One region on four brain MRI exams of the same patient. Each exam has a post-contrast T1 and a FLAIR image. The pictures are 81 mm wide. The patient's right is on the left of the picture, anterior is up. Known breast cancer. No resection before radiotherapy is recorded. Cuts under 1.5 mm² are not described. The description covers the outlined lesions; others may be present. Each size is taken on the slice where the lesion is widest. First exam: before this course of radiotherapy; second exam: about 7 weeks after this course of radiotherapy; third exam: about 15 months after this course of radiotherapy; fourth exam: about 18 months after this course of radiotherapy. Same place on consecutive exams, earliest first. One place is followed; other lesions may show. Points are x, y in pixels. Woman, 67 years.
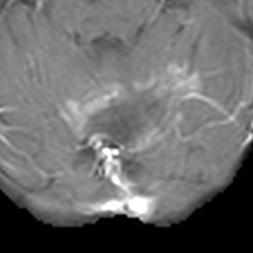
First exam: 46 × 24 mm, 7.9 mL, faint, (127, 113).
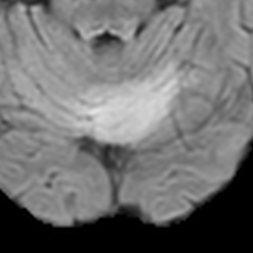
First exam, FLAIR: no edema outlined at this level.
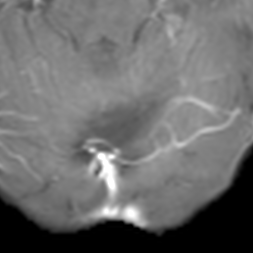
Second exam: 42 × 21 mm, 6.9 mL, faint, (131, 114).
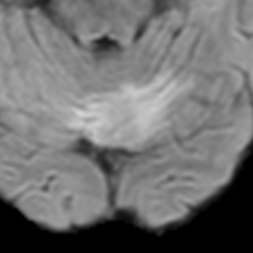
Second exam, FLAIR: no edema outlined at this level.
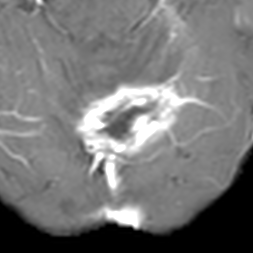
Third exam: 42 × 29 mm, 9.9 mL, (125, 120).
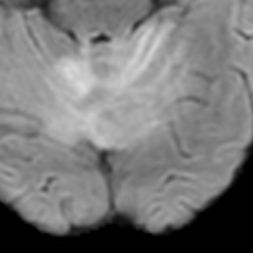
Third exam, FLAIR: edema 55 × 26 mm at this level, 30 mL in all.
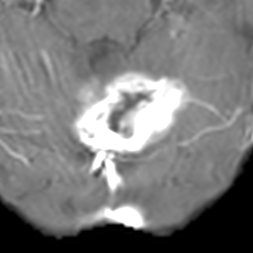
Fourth exam: 41 × 26 mm, 11 mL, (130, 112).
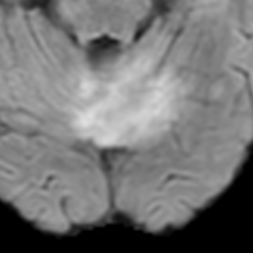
Fourth exam, FLAIR: edema 40 × 15 mm at this level, 6.4 mL in all.
Findings: The images follow a metastasis on both sides of the midline. On the second exam, it measures 42 mm against 46 mm before (volume 7.9 to 6.9 mL). On the third exam, it measures 42 mm against 42 mm before (volume 6.9 to 9.9 mL). On the fourth exam, it measures 41 mm against 42 mm before (volume 9.9 to 11 mL). Over the same time the edema increased from 0 to 6.4 mL.